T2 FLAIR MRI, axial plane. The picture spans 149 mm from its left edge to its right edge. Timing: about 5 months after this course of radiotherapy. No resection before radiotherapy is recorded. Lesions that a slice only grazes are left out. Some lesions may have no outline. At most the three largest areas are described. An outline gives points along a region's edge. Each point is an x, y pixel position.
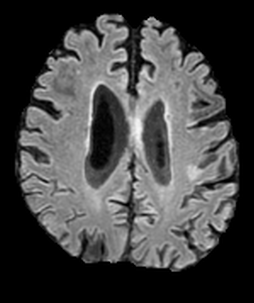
A lesion of 4 mm in the left frontoparietal region has surrounding bright signal, in keeping with edema, over 10 × 8 mm. Extent of the bright signal: outline (190, 165) (196, 166) (200, 172) (198, 179) (194, 182) (188, 179) (187, 168). Bright signal of 4 mm, edema or treatment change, borders a 5 × 5 mm lesion in the left frontal lobe. Extent of the bright signal: outline (166, 106) (169, 106) (170, 111) (165, 113).